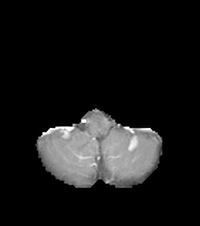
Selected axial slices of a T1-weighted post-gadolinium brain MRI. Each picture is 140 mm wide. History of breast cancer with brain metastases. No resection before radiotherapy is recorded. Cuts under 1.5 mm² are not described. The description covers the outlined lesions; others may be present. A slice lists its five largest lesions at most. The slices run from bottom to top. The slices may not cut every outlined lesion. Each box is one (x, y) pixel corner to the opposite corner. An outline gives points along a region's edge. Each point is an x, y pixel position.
Slice 1: Enhancing lesion in the left cerebellar hemisphere, 12 × 7 mm.
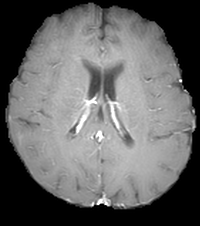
Slice 2: Faint lesion in the right temporoparietal region, 3 mm, box (17, 133) to (21, 137).
Findings: The exam shows two outlined metastases, 0.58 mL in all. The largest by volume lies in the left cerebellar hemisphere and measures 12 × 7 mm. Supratentorial: one; infratentorial: one.
Impression: Multiple brain metastases.